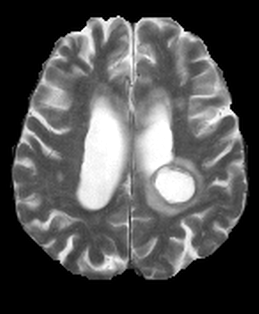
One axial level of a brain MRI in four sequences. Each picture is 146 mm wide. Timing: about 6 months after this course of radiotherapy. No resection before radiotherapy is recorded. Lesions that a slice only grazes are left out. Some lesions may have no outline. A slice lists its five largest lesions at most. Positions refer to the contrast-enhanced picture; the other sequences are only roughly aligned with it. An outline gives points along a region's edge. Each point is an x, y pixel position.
T2-weighted image.
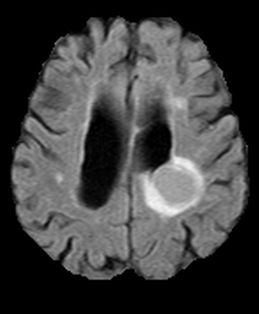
T2 FLAIR image.
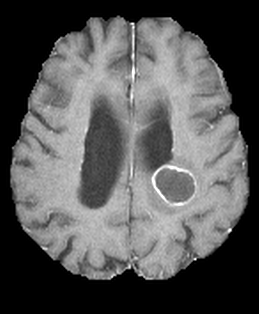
T1-weighted post-gadolinium image.
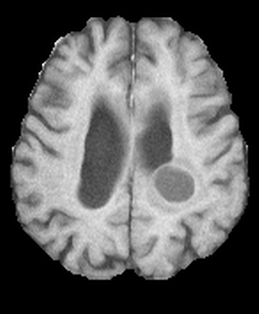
Unenhanced T1-weighted image.
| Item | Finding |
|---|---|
| Lesion 1 | metastatic lesion in the left frontoparietal region, 28 × 24 mm, rim-enhancing, edema 39 × 39 mm; outline 164,164 177,164 193,172 197,197 188,205 168,207 154,193 150,178 |